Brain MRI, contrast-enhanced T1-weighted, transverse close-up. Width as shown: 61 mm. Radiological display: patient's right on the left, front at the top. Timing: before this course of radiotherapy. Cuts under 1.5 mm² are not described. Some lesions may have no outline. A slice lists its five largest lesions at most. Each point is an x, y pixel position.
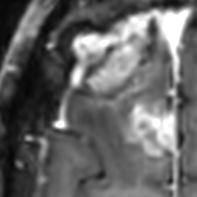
{"lesion 1": "enhancing lesion in the right frontal lobe, 18 × 16 mm, small non-enhancing parts; (151, 129)"}